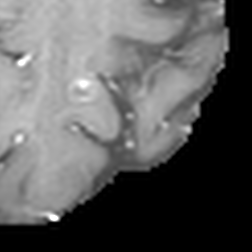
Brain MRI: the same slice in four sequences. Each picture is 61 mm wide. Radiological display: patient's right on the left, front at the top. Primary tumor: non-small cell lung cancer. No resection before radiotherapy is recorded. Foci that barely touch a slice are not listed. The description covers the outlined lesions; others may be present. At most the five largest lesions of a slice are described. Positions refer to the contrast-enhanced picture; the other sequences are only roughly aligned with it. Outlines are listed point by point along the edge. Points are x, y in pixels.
T1-weighted post-gadolinium image.
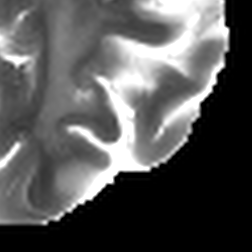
T2-weighted image.
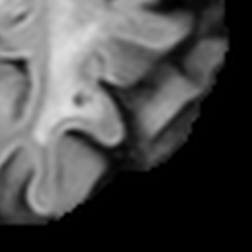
T2 FLAIR image.
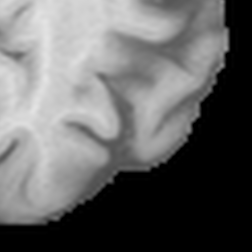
Unenhanced T1-weighted image.
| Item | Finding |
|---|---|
| Lesion 1 | lesion in the left parietal lobe, 8 × 6 mm, faint, edema 22 × 17 mm; outline 74,79 96,84 98,101 71,101 67,84 |